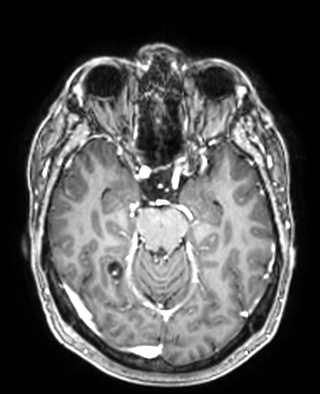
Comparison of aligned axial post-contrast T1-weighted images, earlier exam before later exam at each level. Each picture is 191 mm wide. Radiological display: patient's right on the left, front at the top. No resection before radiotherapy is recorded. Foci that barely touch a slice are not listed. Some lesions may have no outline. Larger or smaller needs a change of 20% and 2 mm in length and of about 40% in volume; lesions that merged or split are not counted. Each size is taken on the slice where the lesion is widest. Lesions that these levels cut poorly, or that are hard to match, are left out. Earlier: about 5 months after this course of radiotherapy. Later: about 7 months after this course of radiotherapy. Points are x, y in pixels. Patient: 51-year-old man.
Level 1, earlier: lesion near the tentorium on the right, 6 mm, (115, 273).
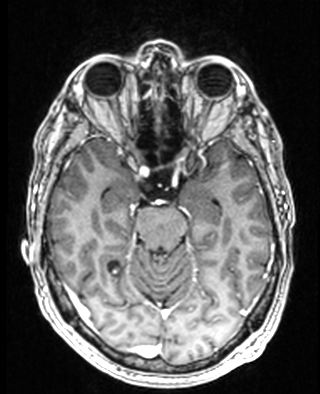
Level 1, later: the lesion near the tentorium on the right measures 5 mm against 6 mm before (volume 0.03 to 0.04 mL), (115, 271).
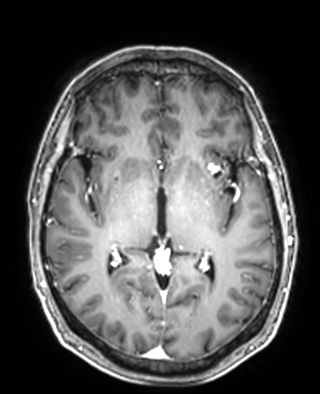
Level 2, earlier: lesion in the left subinsular region, 13 mm.
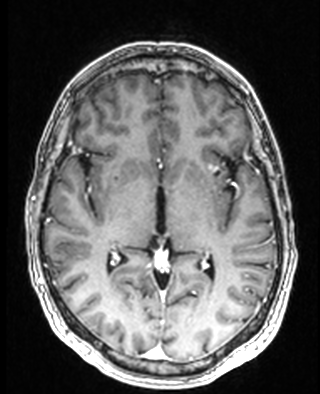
Level 2, later: the lesion in the left subinsular region measures 12 mm, previously 13 mm (volume 0.40 to 0.40 mL).
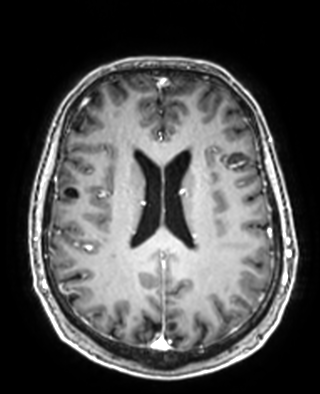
Level 3, earlier: lesion in the left frontal lobe, 10 mm.
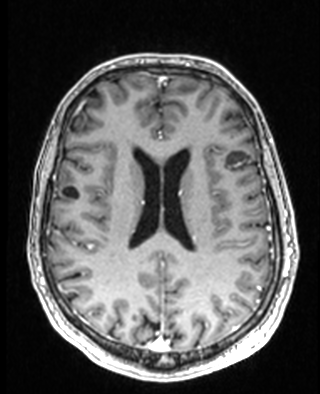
Level 3, later: the lesion in the left frontal lobe is larger: 13 mm, previously 10 mm.
{"outlined metastases": "3 earlier, 3 later", "their volume": "0.58 to 1.1 mL", "changes": "one larger"}